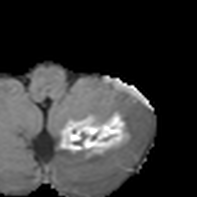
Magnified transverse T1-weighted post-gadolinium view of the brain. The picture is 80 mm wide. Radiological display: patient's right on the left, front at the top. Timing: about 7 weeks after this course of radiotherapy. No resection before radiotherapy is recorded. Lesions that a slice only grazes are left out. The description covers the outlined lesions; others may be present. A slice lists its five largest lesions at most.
- There is an enhancing mass in the left cerebellar hemisphere, measuring 30 × 20 mm. A small part of it does not enhance.